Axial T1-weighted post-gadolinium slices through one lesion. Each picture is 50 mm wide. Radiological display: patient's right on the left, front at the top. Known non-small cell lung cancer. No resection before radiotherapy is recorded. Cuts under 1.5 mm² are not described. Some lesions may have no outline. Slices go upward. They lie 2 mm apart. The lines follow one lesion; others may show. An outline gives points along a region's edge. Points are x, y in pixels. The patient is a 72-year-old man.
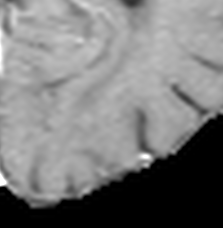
Slice 1: the lesion has no outline here.
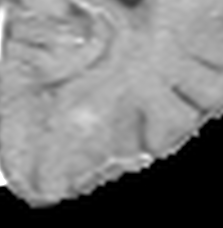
Slice 2: 7 × 6 mm, faint, outline 77,105 89,105 96,111 97,123 92,131 81,132 70,122 70,111.
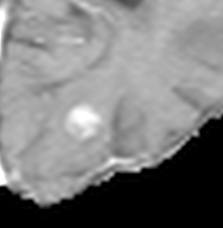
Slice 3: 10 × 8 mm, outline 80,101 101,117 101,139 92,147 78,144 65,130 66,115.
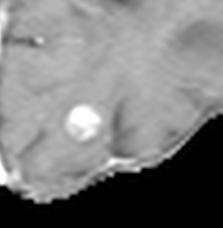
Slice 4: 10 × 9 mm, outline 77,105 91,106 106,120 100,136 88,146 75,145 60,123 62,114.
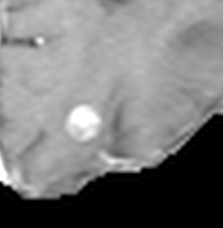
Slice 5: 10 × 9 mm, outline 85,102 96,106 106,119 105,131 94,141 76,141 61,126 70,107.
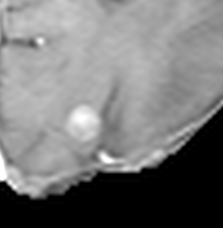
Slice 6: 9 × 9 mm, outline 73,105 93,105 105,120 96,140 76,141 65,130 65,117.
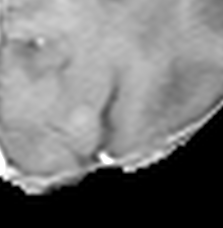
Slice 7: 6 × 4 mm, faint, outline 77,105 91,106 96,111 95,119 90,123 74,122 70,111.
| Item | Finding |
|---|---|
| Lesion | enhancing lesion in the left parieto-occipital region |
| Size | 10 × 9 mm axial, 12 mm high, 0.60 mL |